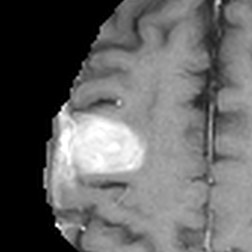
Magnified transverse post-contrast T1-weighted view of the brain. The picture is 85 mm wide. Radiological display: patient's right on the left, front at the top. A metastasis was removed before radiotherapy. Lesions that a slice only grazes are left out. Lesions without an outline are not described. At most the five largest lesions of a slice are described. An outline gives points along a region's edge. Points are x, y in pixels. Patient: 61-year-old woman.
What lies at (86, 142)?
Enhancing tissue at the site of surgery in the right frontoparietal region measures 35 × 31 mm.
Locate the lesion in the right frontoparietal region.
Outline 69,107 112,114 138,127 147,142 147,164 130,177 76,174 60,190 49,156 58,119.
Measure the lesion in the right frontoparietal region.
About 35 × 31 mm.